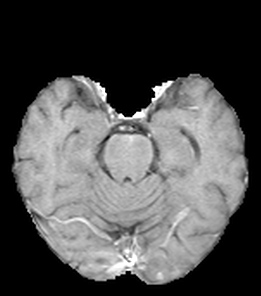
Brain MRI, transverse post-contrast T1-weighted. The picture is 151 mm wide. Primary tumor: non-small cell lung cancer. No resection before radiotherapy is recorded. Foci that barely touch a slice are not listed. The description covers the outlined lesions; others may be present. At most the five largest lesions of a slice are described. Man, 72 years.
Findings: An enhancing metastasis, 6 × 5 mm, lies in the left occipital region.
Impression: Enhancing lesion in the left occipital region.